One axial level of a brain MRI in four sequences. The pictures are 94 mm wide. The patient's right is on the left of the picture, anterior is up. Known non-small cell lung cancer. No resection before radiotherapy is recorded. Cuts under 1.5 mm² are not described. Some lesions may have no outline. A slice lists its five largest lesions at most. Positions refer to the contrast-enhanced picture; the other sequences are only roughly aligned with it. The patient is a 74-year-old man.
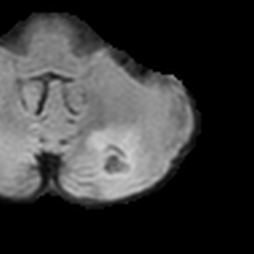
T2 FLAIR image.
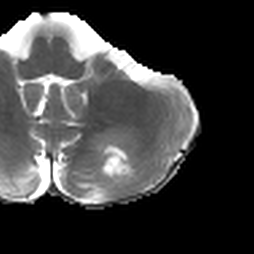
T2-weighted image.
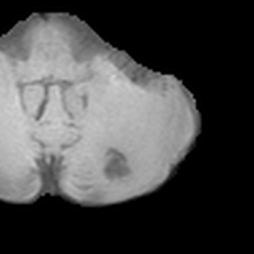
Unenhanced T1-weighted image.
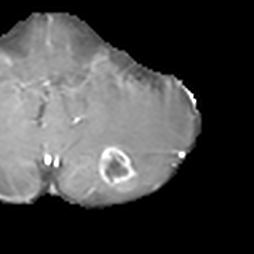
Post-contrast T1-weighted image.
Findings: There is an enhancing metastasis in the left cerebellar hemisphere, measuring 20 × 13 mm. It has a non-enhancing center. Bright T2/FLAIR signal (edema or treatment change) of 20 × 12 mm is outlined beside it.
Impression: Metastasis in the left cerebellar hemisphere.